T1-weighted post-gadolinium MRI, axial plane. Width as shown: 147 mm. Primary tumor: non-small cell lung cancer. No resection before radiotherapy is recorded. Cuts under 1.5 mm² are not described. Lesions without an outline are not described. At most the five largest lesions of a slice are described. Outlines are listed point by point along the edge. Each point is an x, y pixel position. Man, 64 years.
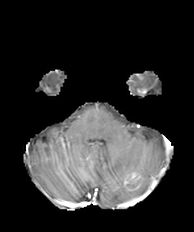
- A lesion in the left cerebellar hemisphere measures 16 × 13 mm. Its enhancement is faint at this level. Location in the picture: outline 132,172 138,173 142,176 142,185 134,191 127,191 124,186 124,182 127,175 129,175.